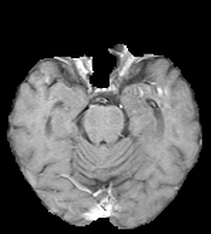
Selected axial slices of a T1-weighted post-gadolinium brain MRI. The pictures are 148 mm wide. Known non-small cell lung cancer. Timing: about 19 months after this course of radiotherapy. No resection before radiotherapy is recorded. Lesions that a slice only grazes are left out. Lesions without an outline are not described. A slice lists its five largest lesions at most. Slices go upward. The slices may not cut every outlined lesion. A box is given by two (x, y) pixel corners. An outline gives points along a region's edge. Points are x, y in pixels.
Slice 1: Faint lesion in the left occipital lobe, 5 × 5 mm, box (127, 218)-(134, 224).
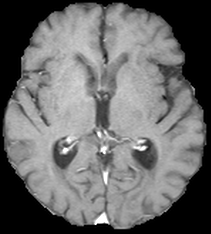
Slice 2: Faint lesion in the left parieto-occipital region, 6 × 5 mm, box (129, 201)-(138, 208).
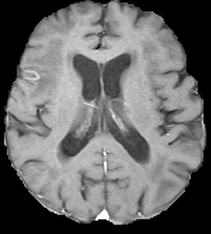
Slice 3: Poorly enhancing lesion in the right frontal lobe, 13 × 9 mm, box (22, 69)-(40, 81).
- Three metastases are outlined on this exam, with a total volume of 1.0 mL.
- The largest by volume lies in the right frontal lobe and measures 13 × 9 mm.